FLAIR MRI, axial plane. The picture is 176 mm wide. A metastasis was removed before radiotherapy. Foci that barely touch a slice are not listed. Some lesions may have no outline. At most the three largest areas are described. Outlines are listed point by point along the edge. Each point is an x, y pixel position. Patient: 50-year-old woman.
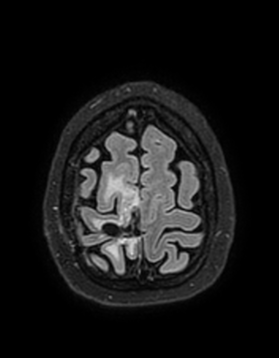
Bright signal of 23 × 20 mm, edema or treatment change, lies around the site of surgery over the right frontoparietal region. Extent of the bright signal: outline 110,175 124,176 125,183 131,188 138,190 139,197 134,193 126,193 123,197 114,196 109,202 106,202 104,200 104,193 106,190 107,179. Edema of 8 × 6 mm is seen at this level, with no outlined lesion in it. Extent of the bright signal: outline 94,218 105,221 101,229 94,226 92,222 92,219. Bright signal of 9 × 6 mm, edema or treatment change, lies around the site of surgery over the right frontoparietal region. Extent of the bright signal: outline 109,245 113,245 115,248 118,248 119,254 117,257 106,250.